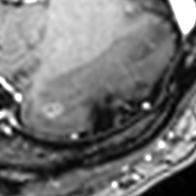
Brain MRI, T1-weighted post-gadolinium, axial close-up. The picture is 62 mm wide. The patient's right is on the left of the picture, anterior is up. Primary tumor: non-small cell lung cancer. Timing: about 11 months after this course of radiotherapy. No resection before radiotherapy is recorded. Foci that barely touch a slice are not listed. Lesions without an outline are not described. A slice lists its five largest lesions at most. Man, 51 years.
{"lesion 1": "enhancing nodule in the left cerebellar hemisphere, 8 × 6 mm"}